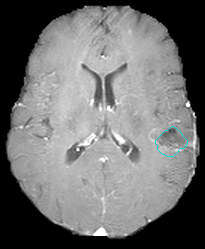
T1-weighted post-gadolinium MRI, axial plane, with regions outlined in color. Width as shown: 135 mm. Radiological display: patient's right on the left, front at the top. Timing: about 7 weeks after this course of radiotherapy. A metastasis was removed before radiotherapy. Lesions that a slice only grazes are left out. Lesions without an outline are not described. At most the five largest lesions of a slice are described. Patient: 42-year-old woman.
Cyan: tumor.
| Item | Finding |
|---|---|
| Lesion 1 | outlined tissue at the operated site in the left parietal lobe, 21 × 19 mm, faint |